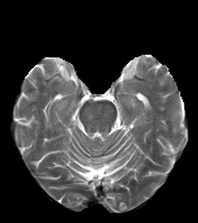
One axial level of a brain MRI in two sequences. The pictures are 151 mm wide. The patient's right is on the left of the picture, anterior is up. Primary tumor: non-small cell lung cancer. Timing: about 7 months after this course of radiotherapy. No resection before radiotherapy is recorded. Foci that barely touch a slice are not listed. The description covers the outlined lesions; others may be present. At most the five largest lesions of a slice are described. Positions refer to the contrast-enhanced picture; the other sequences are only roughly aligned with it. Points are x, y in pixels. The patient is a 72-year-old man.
T2-weighted image.
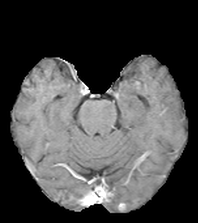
T1-weighted post-gadolinium image.
{"lesion 1": "enhancing lesion at the surface of the left occipital lobe, 8 × 7 mm; (121, 206)"}